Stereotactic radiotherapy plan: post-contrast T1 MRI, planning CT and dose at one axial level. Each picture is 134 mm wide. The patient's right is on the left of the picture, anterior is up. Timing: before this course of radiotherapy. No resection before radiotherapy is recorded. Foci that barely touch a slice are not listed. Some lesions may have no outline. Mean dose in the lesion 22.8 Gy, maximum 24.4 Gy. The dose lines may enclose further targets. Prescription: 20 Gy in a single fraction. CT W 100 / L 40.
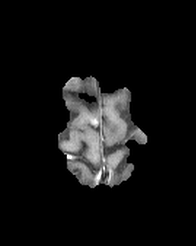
An enhancing lesion, 8 × 7 mm, lies at the surface of the paramedian frontal region.
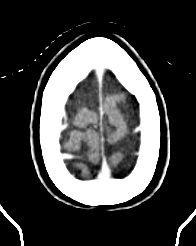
Planning CT at the same level.
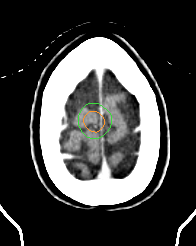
CT with isodose lines: the orange line is the prescription dose and the green line half of it.
{"prescription line": "encloses all or nearly all of the lesion on this slice", "covered by the prescription dose": "87% of the volume", "half-dose region": "24 × 23 mm"}